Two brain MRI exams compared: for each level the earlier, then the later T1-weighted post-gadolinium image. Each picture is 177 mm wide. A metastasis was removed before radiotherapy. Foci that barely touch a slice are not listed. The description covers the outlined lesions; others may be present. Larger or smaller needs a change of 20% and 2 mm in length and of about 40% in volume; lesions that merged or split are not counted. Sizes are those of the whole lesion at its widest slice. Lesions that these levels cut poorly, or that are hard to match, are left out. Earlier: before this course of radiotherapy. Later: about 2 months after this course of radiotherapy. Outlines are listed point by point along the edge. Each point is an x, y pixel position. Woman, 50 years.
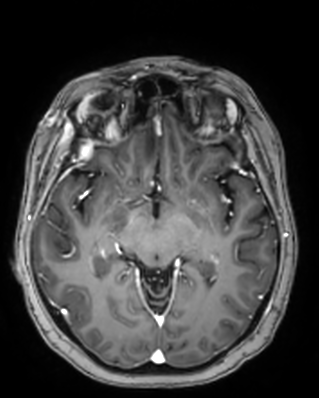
Level 1, earlier: lesion at the surface of the right frontal region, 10 mm, outline 87,147 93,147 95,152 93,155 93,160 90,162 84,162 79,158 79,154.
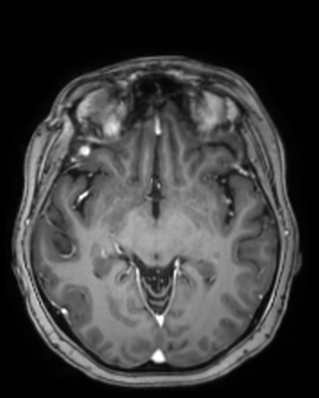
Level 1, later: the lesion at the surface of the right frontal region measures 9 mm against 10 mm before (volume 0.17 to 0.18 mL), outline 84,145 91,149 91,153 84,157 78,153 79,147.
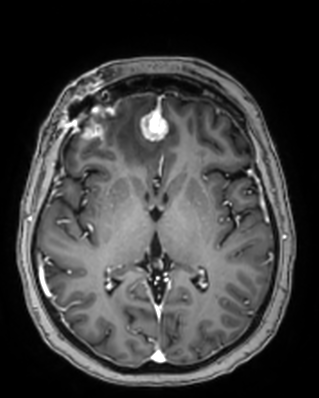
Level 2, earlier: lesion in the paramedian frontal region, 20 mm, outline 156,108 166,119 170,132 163,140 151,143 143,137 139,119.
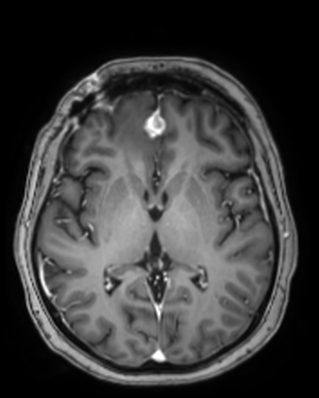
Level 2, later: the lesion in the paramedian frontal region measures 19 mm, previously 20 mm (volume 2.9 to 2.3 mL), outline 157,107 165,117 168,132 149,141 141,131 141,120.
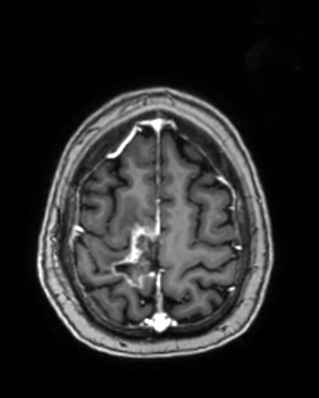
Level 3, earlier: enhancing tissue at the operated site over the right frontoparietal region, 36 mm, outline 136,225 144,226 153,231 155,234 154,239 145,236 141,236 137,243 137,246 142,250 138,262 136,264 128,262 121,264 115,268 115,270 120,273 125,273 131,277 135,283 137,283 138,276 143,275 146,284 144,289 133,288 121,277 116,277 111,274 111,263 116,260 125,258 128,255 131,249 131,232.
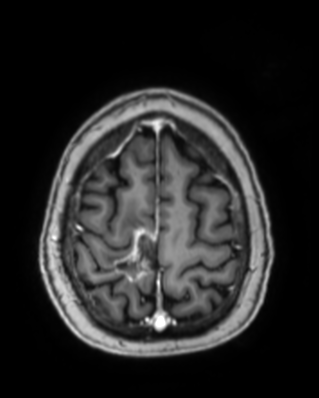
Level 3, later: the enhancing tissue at the operated site over the right frontoparietal region has a volume of 3.8 mL, previously 3.9 mL, outline 149,225 156,232 156,240 153,241 146,234 143,234 138,243 138,251 140,255 146,260 147,265 153,269 153,272 150,275 143,277 138,282 129,282 124,275 115,275 115,266 113,261 117,258 124,257 132,249 133,230 137,226 146,227.
Findings: Outlined metastases on the whole exam apart from tissue at the site of surgery: two earlier, two now. Their total volume went from 3.1 to 2.4 mL.